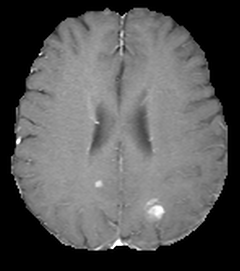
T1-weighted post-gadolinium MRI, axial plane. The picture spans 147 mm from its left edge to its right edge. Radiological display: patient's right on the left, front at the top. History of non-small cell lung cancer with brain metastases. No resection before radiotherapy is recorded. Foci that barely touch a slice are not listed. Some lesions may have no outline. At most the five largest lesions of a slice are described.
Findings: Two lesions are outlined on this slice. There is a metastasis in the right parietal lobe, measuring 6 × 5 mm. An enhancing metastasis in the left parietal lobe measures 15 × 14 mm.
Impression: Multiple brain metastases.